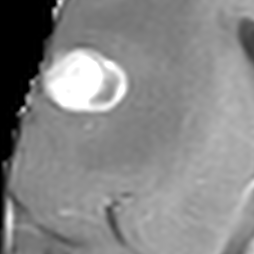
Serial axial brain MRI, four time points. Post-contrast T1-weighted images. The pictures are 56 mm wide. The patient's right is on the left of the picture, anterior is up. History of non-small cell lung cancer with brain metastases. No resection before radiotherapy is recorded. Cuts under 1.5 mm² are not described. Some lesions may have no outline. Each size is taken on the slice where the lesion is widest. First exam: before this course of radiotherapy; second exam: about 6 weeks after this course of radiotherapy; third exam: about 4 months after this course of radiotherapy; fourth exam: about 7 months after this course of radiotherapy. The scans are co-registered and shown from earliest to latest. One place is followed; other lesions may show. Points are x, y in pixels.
First exam: 23 × 18 mm, 3.5 mL, (81, 80).
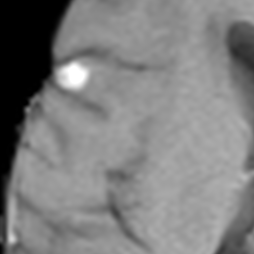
Second exam: 8 × 7 mm, 0.35 mL, (73, 75).
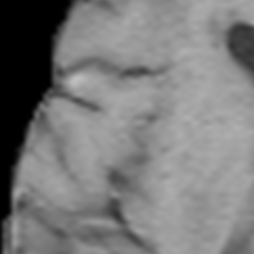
Third exam: 6 × 4 mm, 0.11 mL, (77, 82).
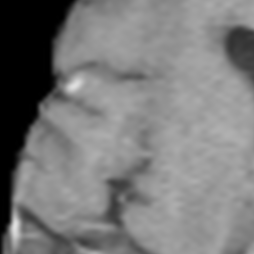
Fourth exam: 9 × 5 mm, 0.20 mL, (81, 79).
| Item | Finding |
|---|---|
| Lesion | lesion in the right frontal lobe |
| Second exam | has shrunk from 23 to 8 mm (volume 3.5 to 0.35 mL) |
| Third exam | measures 6 mm against 8 mm before (volume 0.35 to 0.11 mL) |
| Fourth exam | increased from 6 to 9 mm |